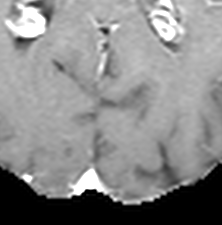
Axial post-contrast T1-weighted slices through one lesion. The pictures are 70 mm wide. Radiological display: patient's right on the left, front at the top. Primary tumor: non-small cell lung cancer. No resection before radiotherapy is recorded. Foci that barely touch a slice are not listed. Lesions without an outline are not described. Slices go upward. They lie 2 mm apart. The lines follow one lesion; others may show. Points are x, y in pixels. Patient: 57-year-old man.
Slice 1: the lesion has no outline here.
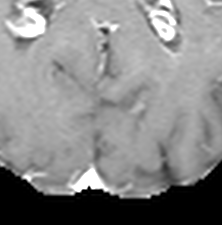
Slice 2: 8 × 4 mm, faint, (140, 100).
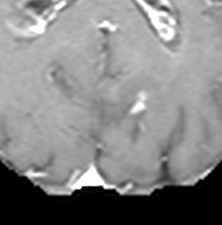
Slice 3: 10 × 6 mm, (140, 105).
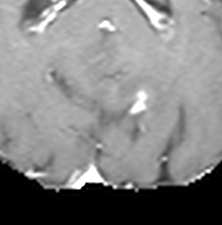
Slice 4: 9 × 6 mm, (140, 105).
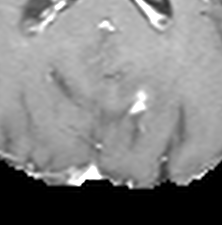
Slice 5: 10 × 6 mm, (141, 96).
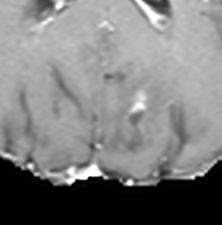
Slice 6: 10 × 6 mm, (139, 100).
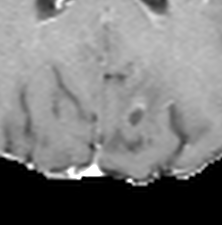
Slice 7: 7 × 6 mm, faint, (139, 100).
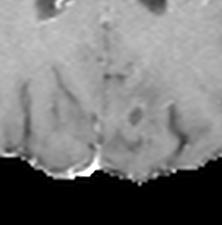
Slice 8: the lesion has no outline here.
The images show an enhancing lesion in the left parieto-occipital region. Overall size: 10 × 6 mm axially, 12 mm craniocaudally; volume 0.37 mL.